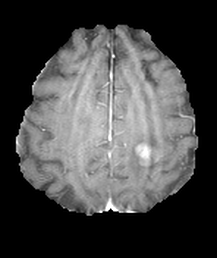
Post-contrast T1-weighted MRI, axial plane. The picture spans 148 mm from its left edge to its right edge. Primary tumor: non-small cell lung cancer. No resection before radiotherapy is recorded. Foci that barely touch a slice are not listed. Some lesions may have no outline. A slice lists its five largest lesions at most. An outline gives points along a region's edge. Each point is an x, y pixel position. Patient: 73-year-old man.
There is an enhancing lesion in the left frontoparietal region, measuring 19 × 15 mm. Location in the picture: outline 144,142 154,148 160,156 160,160 152,166 143,166 135,151 136,146.